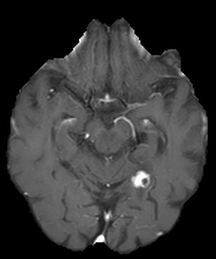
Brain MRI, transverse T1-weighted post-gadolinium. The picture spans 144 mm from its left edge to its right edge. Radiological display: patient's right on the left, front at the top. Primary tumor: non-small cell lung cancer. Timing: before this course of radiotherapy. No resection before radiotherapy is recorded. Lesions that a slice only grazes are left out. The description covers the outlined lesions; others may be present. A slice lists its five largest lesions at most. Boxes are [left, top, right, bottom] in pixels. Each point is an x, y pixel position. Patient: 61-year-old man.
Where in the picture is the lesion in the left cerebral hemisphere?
Box [131, 170, 152, 189].
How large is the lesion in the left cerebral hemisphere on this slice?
About 16 × 14 mm.